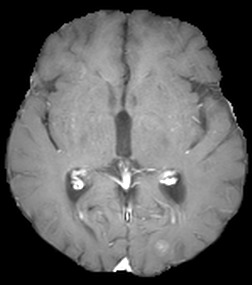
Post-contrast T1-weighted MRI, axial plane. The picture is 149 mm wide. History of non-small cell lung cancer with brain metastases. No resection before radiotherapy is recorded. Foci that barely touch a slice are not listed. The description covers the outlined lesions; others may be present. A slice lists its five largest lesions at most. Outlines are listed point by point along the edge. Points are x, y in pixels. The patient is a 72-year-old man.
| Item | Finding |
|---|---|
| Lesion 1 | lesion in the left parieto-occipital region, 11 × 10 mm, faint; outline 159,240 164,240 169,244 167,253 163,257 158,257 153,253 153,246 |